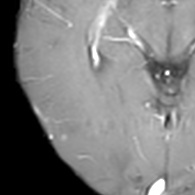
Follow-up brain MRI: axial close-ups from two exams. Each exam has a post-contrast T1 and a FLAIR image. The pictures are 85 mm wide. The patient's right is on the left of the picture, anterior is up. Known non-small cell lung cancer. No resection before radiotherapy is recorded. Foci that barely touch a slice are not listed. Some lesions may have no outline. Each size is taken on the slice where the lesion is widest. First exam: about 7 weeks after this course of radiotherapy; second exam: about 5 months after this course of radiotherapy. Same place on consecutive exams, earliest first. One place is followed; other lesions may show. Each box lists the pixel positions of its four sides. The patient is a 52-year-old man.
First exam: no lesion outlined at this place.
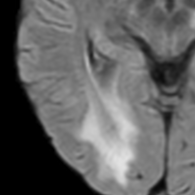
First exam, FLAIR image.
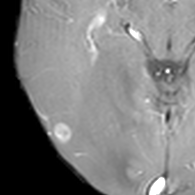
Second exam: 12 × 9 mm, 0.63 mL, box left=53, top=123, right=73, bottom=146.
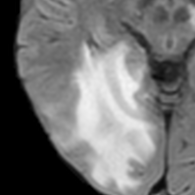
Second exam, FLAIR: edema 63 × 34 mm at this level, 4.1 mL in all.
Findings: The images follow a metastasis in the right temporo-occipital region. On the second exam, it has newly appeared (12 mm).
Impression: New lesion in the right temporo-occipital region.